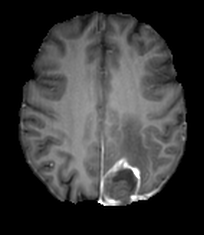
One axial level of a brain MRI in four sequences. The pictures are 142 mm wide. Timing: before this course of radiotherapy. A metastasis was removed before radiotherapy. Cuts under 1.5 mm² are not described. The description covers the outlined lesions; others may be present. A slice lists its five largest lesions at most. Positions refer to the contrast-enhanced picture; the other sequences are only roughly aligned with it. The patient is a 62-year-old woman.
Contrast-enhanced T1-weighted image.
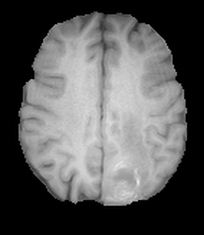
Unenhanced T1-weighted image.
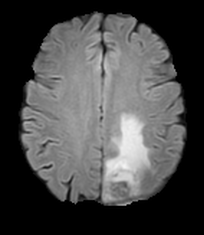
T2 FLAIR image.
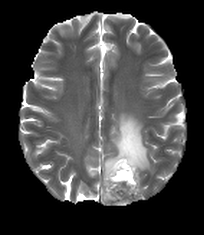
T2-weighted image.
- Enhancing tissue at the operated site, 37 × 28 mm, lies in the left parieto-occipital region. Its center does not enhance. T2/FLAIR-bright signal around it, in keeping with edema, spans 45 × 36 mm.